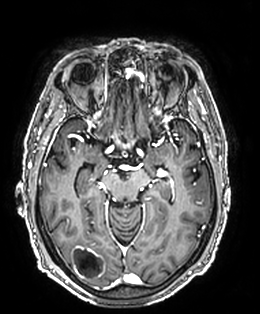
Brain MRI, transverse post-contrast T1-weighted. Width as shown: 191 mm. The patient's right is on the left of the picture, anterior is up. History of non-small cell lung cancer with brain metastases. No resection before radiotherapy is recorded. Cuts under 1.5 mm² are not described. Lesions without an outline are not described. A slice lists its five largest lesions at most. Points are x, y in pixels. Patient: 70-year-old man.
A ring-enhancing lesion, 29 × 23 mm, lies in the right parieto-occipital region. It is ring-enhancing with central necrosis. Position: (87, 264).